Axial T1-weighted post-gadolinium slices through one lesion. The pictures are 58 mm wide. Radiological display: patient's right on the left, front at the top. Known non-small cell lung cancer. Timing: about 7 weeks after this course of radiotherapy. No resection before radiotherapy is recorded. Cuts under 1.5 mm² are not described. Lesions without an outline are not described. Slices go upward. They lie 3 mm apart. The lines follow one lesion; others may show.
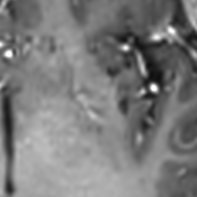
Slice 1: the lesion has no outline here.
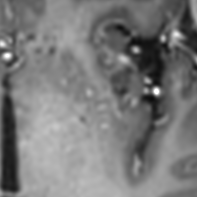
Slice 2: 4 mm.
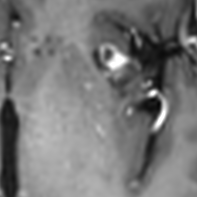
Slice 3: 11 × 8 mm.
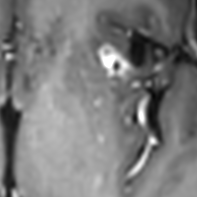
Slice 4: 12 × 7 mm.
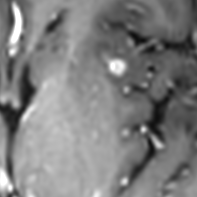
Slice 5: 10 × 7 mm.
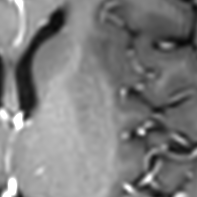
Slice 6: the lesion has no outline here.
The images show an enhancing lesion in the left subinsular region. It measures 12 × 7 mm in the axial plane and 13 mm in total height, with a volume of 0.50 mL. The non-enhancing core makes up 5% of its volume.